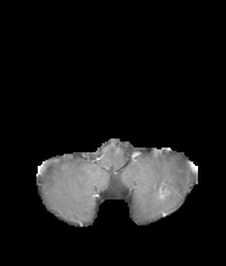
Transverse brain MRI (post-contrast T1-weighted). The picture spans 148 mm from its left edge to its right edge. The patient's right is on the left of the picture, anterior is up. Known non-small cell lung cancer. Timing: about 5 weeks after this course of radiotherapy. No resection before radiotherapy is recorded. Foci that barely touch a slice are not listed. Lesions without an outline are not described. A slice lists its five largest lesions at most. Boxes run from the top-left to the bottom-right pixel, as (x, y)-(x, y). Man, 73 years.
In the left cerebellar hemisphere there is a poorly enhancing lesion, 12 × 8 mm. Position: box (157, 184)-(170, 201).